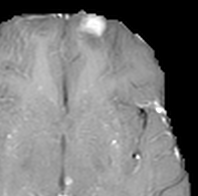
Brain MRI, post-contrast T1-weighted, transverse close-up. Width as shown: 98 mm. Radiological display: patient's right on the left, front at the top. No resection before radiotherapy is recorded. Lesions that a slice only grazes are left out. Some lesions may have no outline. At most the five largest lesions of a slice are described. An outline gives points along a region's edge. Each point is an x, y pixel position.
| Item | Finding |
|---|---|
| Lesion 1 | enhancing lesion near the midline, 5 × 5 mm; outline 64,177 72,177 72,184 65,184 |
| Lesion 2 | enhancing metastasis in the left frontal lobe, 15 × 12 mm; outline 90,13 100,15 106,20 106,30 101,36 78,31 78,24 82,18 |